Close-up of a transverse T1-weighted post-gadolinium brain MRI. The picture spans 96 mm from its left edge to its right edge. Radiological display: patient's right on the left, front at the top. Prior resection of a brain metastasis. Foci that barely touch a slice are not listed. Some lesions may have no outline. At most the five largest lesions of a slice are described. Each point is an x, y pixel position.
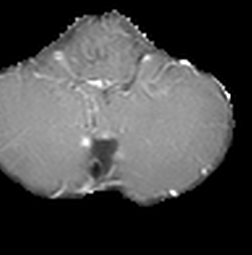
{"lesion 1": "enhancing metastasis in the right medial cerebellum, 6 × 5 mm; (84, 142)", "lesion 2": "poorly enhancing lesion in the cerebellum near the midline, 3 mm; (119, 155)"}